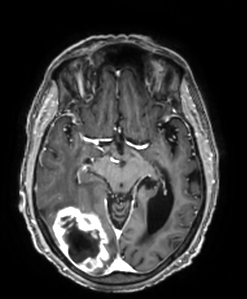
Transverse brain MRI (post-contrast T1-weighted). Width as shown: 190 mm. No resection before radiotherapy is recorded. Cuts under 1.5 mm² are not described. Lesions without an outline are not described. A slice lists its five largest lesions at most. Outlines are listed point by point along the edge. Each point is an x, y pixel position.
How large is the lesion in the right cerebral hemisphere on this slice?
About 57 × 39 mm.
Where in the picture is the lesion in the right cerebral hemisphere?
Outline 69,206 98,215 108,236 106,248 110,259 104,268 93,275 74,266 61,252 54,237 54,218 60,209.
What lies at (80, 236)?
An enhancing lesion in the right cerebral hemisphere measures 57 × 39 mm. It enhances as a rim around a necrotic center.